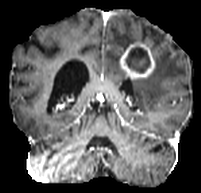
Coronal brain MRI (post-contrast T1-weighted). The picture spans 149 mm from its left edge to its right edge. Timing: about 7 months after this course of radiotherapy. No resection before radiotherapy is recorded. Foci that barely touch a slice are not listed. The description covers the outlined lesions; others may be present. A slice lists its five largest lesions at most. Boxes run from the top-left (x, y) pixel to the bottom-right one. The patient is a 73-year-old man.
A ring-enhancing metastasis, 34 × 28 mm in two parts, lies in the left frontoparietal region. It is ring-enhancing with central necrosis. Position: parts at box (120, 42) to (156, 80) and box (144, 37) to (150, 40).